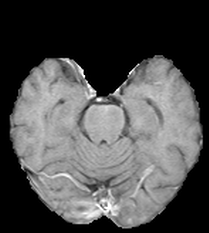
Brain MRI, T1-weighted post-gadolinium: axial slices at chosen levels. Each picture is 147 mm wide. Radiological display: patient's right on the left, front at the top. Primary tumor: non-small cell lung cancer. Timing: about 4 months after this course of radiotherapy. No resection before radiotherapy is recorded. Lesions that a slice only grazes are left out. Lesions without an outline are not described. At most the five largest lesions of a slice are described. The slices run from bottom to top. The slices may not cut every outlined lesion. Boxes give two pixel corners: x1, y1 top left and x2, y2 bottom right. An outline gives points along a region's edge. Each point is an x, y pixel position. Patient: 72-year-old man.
Slice 1: Lesion in the left occipital region, 6 × 5 mm, (129, 222).
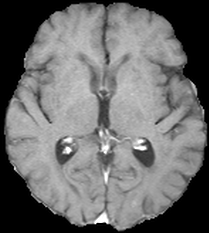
Slice 2: Poorly enhancing lesion in the left parieto-occipital region, 6 × 5 mm, (133, 203).
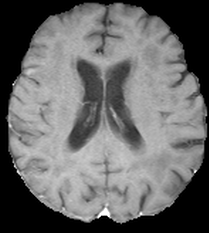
Slice 3: Lesion in the right frontal lobe, 6 × 4 mm, (30, 71).
Findings: Number of metastases: three; total tumor volume 0.44 mL. The largest by volume, 6 × 5 mm, is in the left occipital region.
Impression: Multiple brain metastases.